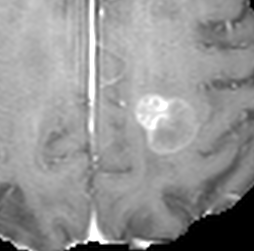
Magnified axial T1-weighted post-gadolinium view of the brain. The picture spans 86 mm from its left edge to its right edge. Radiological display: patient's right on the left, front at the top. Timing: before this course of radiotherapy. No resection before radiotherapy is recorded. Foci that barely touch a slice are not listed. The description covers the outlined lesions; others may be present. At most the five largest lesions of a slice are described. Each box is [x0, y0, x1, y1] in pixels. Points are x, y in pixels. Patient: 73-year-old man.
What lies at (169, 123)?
A ring-enhancing lesion, 23 × 20 mm, lies in the left frontoparietal region. It is ring-enhancing with central necrosis.
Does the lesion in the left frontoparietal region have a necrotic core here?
Yes, a necrotic core is outlined in it.
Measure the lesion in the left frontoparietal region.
About 23 × 20 mm.